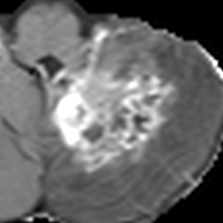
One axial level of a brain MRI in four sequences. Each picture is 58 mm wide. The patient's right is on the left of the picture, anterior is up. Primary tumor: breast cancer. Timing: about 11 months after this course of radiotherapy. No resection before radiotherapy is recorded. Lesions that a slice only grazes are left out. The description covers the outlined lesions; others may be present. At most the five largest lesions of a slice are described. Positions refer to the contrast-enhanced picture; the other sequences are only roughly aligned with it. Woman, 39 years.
Post-contrast T1-weighted image.
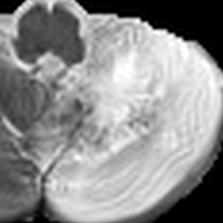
T2-weighted image.
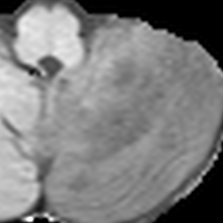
Pre-contrast T1-weighted image.
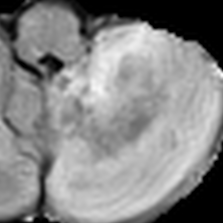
FLAIR image.
An enhancing metastasis, 36 × 32 mm, lies in the left cerebellar hemisphere. A small part of it does not enhance. T2/FLAIR-bright signal around it, in keeping with edema, spans 54 × 42 mm.